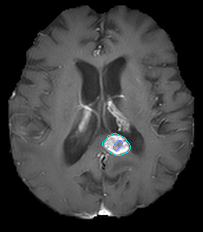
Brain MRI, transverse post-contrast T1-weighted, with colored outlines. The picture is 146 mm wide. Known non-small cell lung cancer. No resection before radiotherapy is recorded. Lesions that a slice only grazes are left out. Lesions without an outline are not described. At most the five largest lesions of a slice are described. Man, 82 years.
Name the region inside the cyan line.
In the left cerebral hemisphere there is an enhancing metastasis, 20 × 15 mm. A necrotic, non-enhancing core lies within it.
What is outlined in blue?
The necrotic core, 7 × 4 mm.